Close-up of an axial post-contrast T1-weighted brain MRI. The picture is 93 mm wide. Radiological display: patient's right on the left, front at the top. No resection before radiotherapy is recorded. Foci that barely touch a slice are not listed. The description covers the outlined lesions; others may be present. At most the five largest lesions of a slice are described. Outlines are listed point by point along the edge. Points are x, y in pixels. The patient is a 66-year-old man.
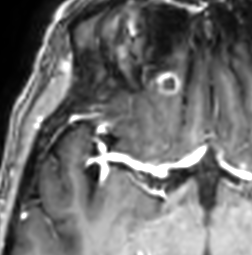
- In the right frontal lobe there is a metastasis, 11 × 10 mm. A necrotic, non-enhancing core lies within it. In the picture: outline (162, 72) (174, 72) (183, 78) (183, 90) (179, 94) (166, 97) (159, 93) (156, 78).